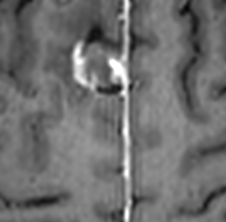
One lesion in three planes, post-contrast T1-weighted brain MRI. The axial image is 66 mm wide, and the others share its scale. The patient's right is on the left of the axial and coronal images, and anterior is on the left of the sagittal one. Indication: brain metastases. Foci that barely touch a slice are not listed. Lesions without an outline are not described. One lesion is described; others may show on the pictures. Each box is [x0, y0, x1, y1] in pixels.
Axial: 21 × 14 mm, box [74, 40, 125, 101].
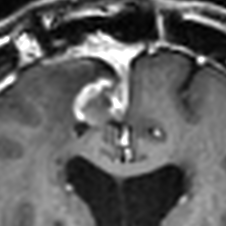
Coronal: 16 × 14 mm, box [74, 74, 122, 125].
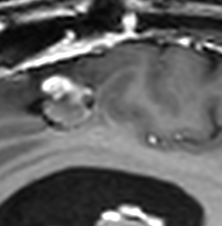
Sagittal: 18 × 16 mm, box [41, 74, 101, 125].
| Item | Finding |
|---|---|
| Lesion | enhancing lesion in the right frontal lobe |
| Size | 21 × 14 mm axial, 15 mm high, 1.6 mL |
| Necrotic core | 26% |